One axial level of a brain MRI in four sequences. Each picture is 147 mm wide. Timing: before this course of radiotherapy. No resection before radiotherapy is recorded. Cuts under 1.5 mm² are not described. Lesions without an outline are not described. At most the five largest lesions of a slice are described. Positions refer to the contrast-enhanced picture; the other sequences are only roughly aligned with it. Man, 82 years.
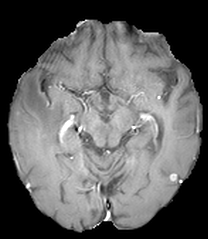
Post-contrast T1-weighted image.
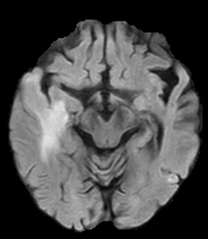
FLAIR image.
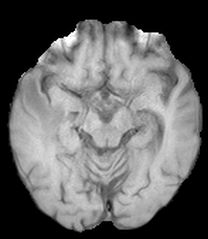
Unenhanced T1-weighted image.
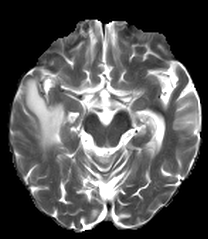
T2-weighted image.
A metastasis, 7 × 6 mm, lies in the left temporo-occipital region. No surrounding edema is seen on this slice.